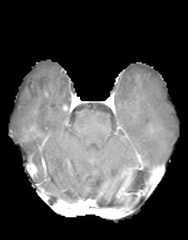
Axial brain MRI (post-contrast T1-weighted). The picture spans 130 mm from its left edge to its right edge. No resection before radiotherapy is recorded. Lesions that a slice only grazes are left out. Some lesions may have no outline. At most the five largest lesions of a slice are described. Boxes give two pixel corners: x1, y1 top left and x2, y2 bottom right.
{"lesion 1": "enhancing lesion in the right temporal lobe, 6 × 4 mm; box x1=62 y1=104 x2=68 y2=112"}